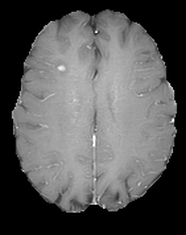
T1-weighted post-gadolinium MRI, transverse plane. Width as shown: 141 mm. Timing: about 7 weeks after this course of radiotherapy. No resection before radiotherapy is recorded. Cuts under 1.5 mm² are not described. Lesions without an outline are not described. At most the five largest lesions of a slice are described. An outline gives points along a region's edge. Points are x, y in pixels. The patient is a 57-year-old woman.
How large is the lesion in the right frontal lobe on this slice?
About 7 × 5 mm.
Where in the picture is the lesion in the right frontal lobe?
Outline 59,65 64,65 66,70 59,71 57,69 57,66.